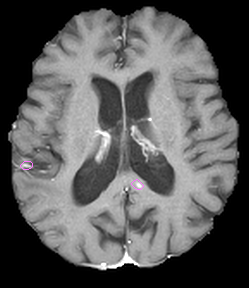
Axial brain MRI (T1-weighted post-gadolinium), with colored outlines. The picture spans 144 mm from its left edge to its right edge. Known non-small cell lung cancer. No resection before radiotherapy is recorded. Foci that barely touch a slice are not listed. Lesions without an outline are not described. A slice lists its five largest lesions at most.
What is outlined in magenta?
A metastatic lesion, 7 × 4 mm, lies in the right temporal lobe. An enhancing lesion, 7 × 5 mm, lies in the left cerebral hemisphere.